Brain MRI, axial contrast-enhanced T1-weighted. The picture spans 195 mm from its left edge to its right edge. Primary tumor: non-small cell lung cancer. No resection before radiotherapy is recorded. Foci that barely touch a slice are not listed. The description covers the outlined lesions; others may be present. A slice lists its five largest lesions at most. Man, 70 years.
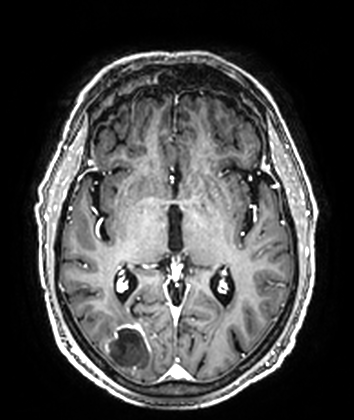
- In the right parieto-occipital region there is a largely necrotic metastasis, 28 × 25 mm. It is ring-enhancing with central necrosis.